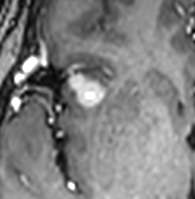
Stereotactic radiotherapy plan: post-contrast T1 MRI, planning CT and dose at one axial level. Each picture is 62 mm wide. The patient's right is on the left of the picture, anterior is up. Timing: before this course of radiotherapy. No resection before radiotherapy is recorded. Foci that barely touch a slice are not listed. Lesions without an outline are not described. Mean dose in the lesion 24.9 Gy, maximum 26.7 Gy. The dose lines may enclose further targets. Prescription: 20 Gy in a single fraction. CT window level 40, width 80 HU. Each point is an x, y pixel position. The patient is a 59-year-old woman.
In the right fronto-insular region there is a metastatic lesion, 16 × 10 mm. Location in the picture: (87, 92).
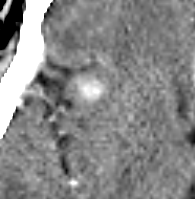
Planning CT at the same level.
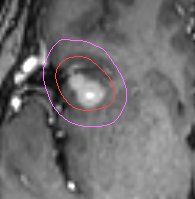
MRI with isodose lines: the red line is the prescription dose and the magenta line half of it.
{"prescription line": "encloses all or nearly all of the lesion on this slice", "covered by the prescription dose": "98% of the volume", "half-dose region": "31 × 24 mm"}